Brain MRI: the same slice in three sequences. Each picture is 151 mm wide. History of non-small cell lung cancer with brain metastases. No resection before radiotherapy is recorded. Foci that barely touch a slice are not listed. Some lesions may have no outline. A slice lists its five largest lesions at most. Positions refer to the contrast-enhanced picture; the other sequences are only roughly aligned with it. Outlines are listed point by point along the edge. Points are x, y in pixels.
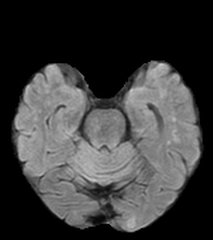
FLAIR image.
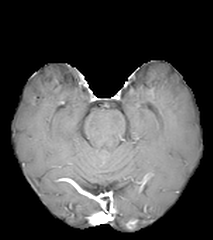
Contrast-enhanced T1-weighted image.
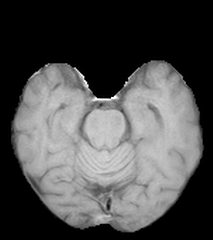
Pre-contrast T1-weighted image.
Findings: In the left occipital lobe there is an enhancing lesion, 12 × 9 mm. No surrounding edema is seen on this slice. Location in the picture: outline (130, 218) (139, 219) (139, 224) (135, 230) (127, 231) (125, 229) (125, 224).
Impression: Enhancing nodule in the left occipital lobe.